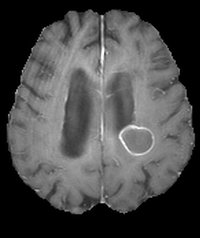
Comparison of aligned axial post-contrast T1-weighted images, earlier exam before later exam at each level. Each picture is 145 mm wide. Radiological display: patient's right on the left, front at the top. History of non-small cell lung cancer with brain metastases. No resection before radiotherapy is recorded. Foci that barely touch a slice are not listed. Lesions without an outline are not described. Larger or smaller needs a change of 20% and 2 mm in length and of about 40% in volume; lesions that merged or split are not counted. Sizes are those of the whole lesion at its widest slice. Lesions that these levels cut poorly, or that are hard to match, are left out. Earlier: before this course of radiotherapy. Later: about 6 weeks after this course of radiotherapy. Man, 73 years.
Level 1, earlier: lesion in the left frontoparietal region, 28 mm.
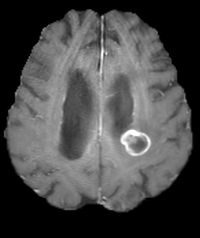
Level 1, later: the lesion in the left frontoparietal region measures 24 mm against 28 mm before (volume 8.6 to 6.2 mL).
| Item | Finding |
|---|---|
| Outlined metastases | 1 earlier, 1 later |
| Their volume | 8.6 to 6.2 mL |